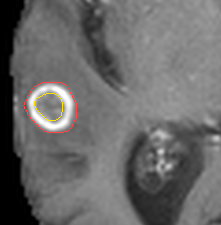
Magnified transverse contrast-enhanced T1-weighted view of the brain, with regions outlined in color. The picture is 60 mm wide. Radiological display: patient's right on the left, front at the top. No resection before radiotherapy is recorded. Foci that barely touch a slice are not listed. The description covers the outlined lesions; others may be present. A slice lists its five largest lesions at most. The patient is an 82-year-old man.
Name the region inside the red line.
In the right temporal lobe there is an enhancing metastasis, 15 × 13 mm. It has a non-enhancing center.
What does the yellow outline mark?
The necrotic core, 8 × 7 mm.